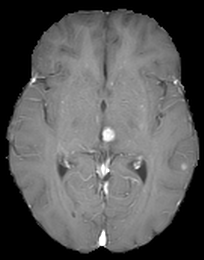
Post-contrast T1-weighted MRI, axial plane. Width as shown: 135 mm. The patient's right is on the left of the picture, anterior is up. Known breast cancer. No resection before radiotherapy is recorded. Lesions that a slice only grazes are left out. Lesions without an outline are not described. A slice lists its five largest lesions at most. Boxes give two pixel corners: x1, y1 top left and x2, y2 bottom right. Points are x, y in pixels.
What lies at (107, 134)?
An enhancing lesion near the midline measures 10 × 10 mm.
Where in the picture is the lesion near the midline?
Box x1=101 y1=127 x2=115 y2=142.
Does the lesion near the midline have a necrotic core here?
No necrotic core is outlined in it.